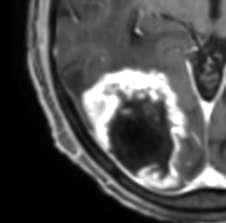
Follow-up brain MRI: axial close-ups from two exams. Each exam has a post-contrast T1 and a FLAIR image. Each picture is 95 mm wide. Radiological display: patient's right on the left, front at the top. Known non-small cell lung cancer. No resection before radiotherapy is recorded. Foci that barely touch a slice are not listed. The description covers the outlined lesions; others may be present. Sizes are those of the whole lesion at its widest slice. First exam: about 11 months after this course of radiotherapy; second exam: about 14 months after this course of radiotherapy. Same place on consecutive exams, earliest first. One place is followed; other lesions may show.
First exam: 58 × 35 mm, 52 mL.
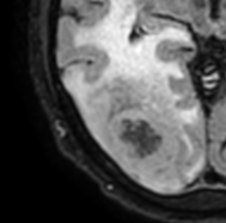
First exam, FLAIR: edema 56 × 43 mm at this level, 113 mL in all.
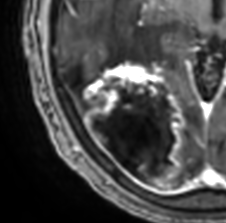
Second exam: 62 × 40 mm, 53 mL in two parts.
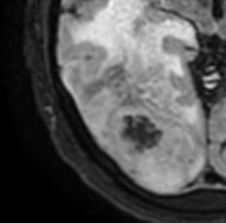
Second exam, FLAIR: edema 59 × 49 mm at this level, 135 mL in all.
- A lesion in the right cerebral hemisphere is followed.
- On the second exam, it has a volume of 53 mL, previously 52 mL.